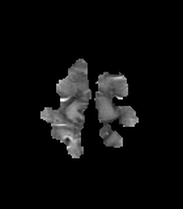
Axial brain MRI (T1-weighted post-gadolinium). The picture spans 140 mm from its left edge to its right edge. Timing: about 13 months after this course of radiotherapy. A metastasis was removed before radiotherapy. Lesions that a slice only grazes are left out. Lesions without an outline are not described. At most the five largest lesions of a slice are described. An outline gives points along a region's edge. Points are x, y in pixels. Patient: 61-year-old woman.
A faint lesion, 12 × 11 mm, lies in the right frontoparietal region. Location in the picture: outline (64, 135) (71, 135) (74, 139) (70, 150) (67, 150) (67, 146) (64, 141) (63, 143) (60, 142) (61, 137).